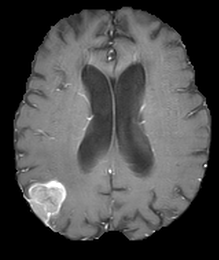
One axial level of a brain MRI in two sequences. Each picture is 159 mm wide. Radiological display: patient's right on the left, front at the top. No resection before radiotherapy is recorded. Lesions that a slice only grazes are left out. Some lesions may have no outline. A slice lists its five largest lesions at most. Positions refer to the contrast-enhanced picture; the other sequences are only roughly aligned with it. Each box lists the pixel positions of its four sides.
T1-weighted post-gadolinium image.
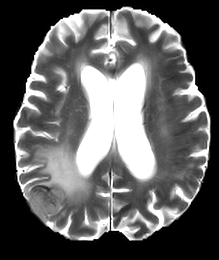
T2-weighted image.
There is a metastasis in the right parieto-occipital region, measuring 35 × 29 mm. Bright T2/FLAIR signal (edema or treatment change) of 54 × 38 mm surrounds it. Location in the picture: box left=28, top=178, right=67, bottom=225.